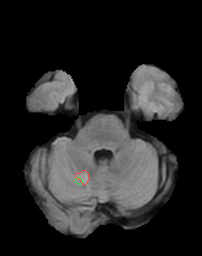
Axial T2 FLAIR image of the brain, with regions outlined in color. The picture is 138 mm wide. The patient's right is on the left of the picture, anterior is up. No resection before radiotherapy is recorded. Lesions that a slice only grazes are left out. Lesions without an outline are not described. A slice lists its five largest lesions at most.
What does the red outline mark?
FLAIR-bright signal (edema or treatment change), covering 0.5 cm² of this slice.
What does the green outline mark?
There is a lesion in the right cerebellar hemisphere, measuring 5 × 4 mm.